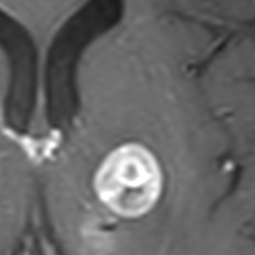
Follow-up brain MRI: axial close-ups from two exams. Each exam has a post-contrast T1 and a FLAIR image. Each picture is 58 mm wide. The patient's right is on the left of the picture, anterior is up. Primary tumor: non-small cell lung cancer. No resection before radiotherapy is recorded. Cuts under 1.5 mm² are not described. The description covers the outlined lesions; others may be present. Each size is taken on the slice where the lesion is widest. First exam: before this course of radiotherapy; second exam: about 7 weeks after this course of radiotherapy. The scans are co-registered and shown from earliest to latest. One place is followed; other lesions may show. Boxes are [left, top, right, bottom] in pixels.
First exam: 20 × 18 mm, 4.1 mL, box [90, 143, 170, 221].
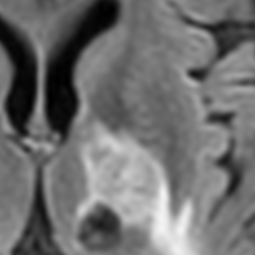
First exam, FLAIR: edema 20 × 15 mm at this level, 20 mL in all.
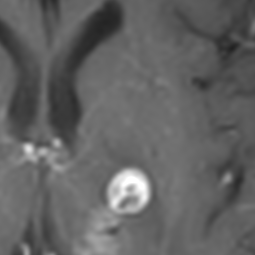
Second exam: 13 × 11 mm, 1.2 mL, box [105, 169, 152, 214].
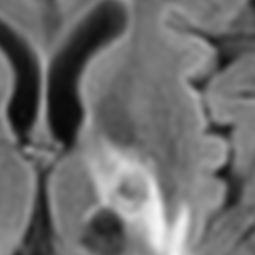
Second exam, FLAIR: edema 31 × 14 mm at this level, 16 mL in all.
The images follow a metastasis in the left deep gray matter. On the second exam, it decreased from 20 to 13 mm (volume 4.1 to 1.2 mL).